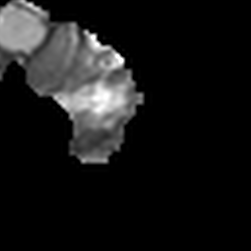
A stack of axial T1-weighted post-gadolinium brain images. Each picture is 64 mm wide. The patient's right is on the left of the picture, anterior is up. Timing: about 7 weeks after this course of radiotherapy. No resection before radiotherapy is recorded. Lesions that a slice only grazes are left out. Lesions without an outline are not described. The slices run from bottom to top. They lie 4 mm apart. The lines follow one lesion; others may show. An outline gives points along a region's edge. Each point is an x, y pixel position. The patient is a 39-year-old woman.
Slice 1: 15 × 9 mm, outline (102, 82) (111, 87) (124, 87) (124, 107) (119, 112) (107, 113) (95, 120) (69, 106) (82, 89).
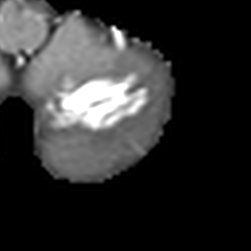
Slice 2: 26 × 15 mm, outline (131, 72) (137, 76) (132, 90) (149, 92) (147, 104) (136, 115) (98, 133) (75, 124) (54, 128) (48, 105) (56, 101) (64, 78) (82, 83) (94, 76) (118, 79).
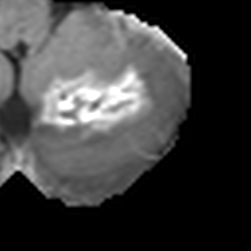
Slice 3: 29 × 18 mm, outline (127, 67) (144, 80) (144, 115) (85, 140) (76, 128) (59, 132) (38, 122) (42, 94) (55, 77) (95, 69) (110, 81).
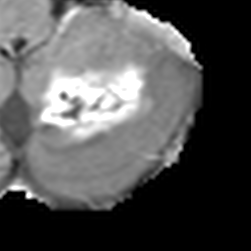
Slice 4: 30 × 21 mm, outline (123, 61) (137, 61) (147, 70) (150, 112) (90, 140) (68, 140) (38, 119) (39, 97) (54, 70) (107, 73).
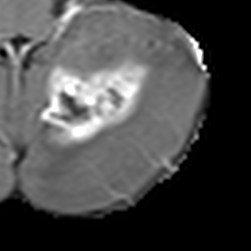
Slice 5: 31 × 21 mm, with a necrotic core, outline (127, 57) (143, 62) (148, 77) (139, 108) (124, 123) (90, 140) (64, 144) (51, 125) (39, 120) (47, 104) (49, 72) (54, 66) (67, 65) (88, 75).
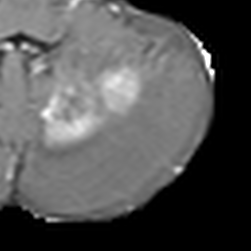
Slice 6: 33 × 20 mm, outline (124, 60) (151, 73) (140, 105) (74, 149) (46, 148) (36, 109) (58, 69) (91, 74).
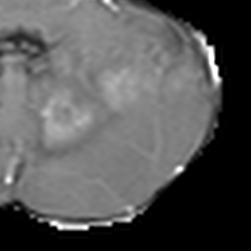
Slice 7: 29 × 14 mm in two parts, faint, parts at outline (63, 86) (78, 105) (90, 103) (98, 117) (83, 137) (47, 145) (40, 108) and outline (110, 69) (130, 69) (140, 79) (135, 100) (120, 109) (110, 108) (100, 93) (100, 80).
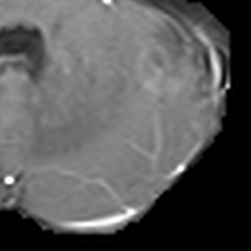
Slice 8: the lesion has no outline here.
The images show an enhancing lesion in the left cerebellar hemisphere. It measures 33 × 20 mm in the axial plane and 26 mm in total height, with a volume of 8.4 mL. The non-enhancing core makes up 5% of its volume.